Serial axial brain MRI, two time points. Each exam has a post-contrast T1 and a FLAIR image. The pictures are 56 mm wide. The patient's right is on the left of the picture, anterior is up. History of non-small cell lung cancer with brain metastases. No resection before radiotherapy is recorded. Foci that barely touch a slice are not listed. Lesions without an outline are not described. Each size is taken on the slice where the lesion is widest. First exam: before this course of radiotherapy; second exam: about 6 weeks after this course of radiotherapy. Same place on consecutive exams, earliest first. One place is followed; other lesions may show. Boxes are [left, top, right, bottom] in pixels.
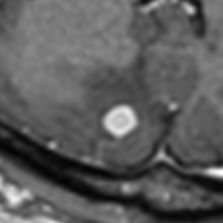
First exam: 10 × 9 mm, 0.33 mL, box [102, 103, 138, 140].
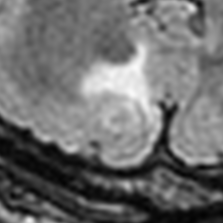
First exam, FLAIR: edema 30 × 24 mm at this level, 5.9 mL in all.
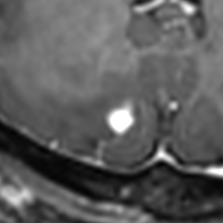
Second exam: 12 × 8 mm, 0.33 mL, box [105, 98, 138, 137].
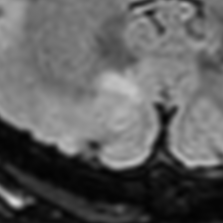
Second exam, FLAIR: edema 11 × 6 mm at this level, 0.37 mL in all.
- A metastasis in the right cerebellar hemisphere is followed.
- On the second exam, it measures 12 mm against 10 mm before (volume 0.33 to 0.33 mL).
- Over the same time the edema decreased from 5.9 to 0.37 mL.